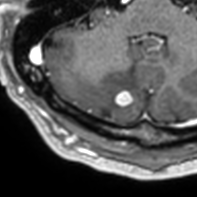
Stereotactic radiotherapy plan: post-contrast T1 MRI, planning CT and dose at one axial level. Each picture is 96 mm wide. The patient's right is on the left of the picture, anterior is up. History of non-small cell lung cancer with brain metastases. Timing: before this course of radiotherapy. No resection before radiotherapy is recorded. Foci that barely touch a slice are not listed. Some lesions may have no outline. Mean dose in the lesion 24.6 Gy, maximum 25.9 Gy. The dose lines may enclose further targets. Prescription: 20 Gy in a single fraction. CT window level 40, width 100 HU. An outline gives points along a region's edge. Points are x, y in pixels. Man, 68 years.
An enhancing nodule in the right cerebellar hemisphere measures 10 × 9 mm. Position: outline 122,90 131,92 135,100 132,104 123,108 114,101 117,93.
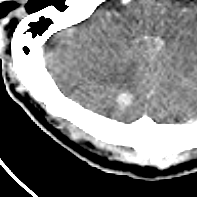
Planning CT at the same level.
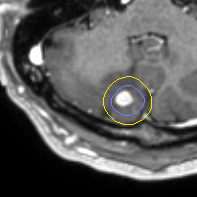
MRI with isodose lines: the blue line is the prescription dose and the yellow line half of it.
On this slice all or nearly all of the lesion lies inside the prescription line. The prescription dose covers 98% of the lesion's volume. The half-dose line encloses 24 × 23 mm on this slice.